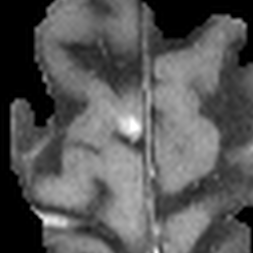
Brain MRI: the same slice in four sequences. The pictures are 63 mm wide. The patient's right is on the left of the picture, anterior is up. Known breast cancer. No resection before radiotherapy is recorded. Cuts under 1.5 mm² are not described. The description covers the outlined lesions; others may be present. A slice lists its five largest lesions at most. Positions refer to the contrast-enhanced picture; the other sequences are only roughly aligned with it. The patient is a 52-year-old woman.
Contrast-enhanced T1-weighted image.
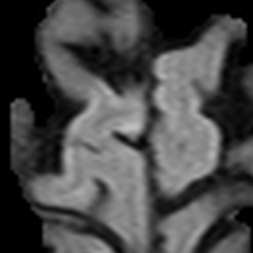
T2 FLAIR image.
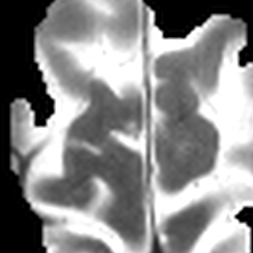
T2-weighted image.
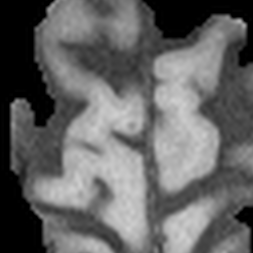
Pre-contrast T1-weighted image.
Findings: There is an enhancing metastasis at the surface of the paramedian frontal region, measuring 9 × 7 mm.
Impression: Enhancing lesion at the surface of the paramedian frontal region.